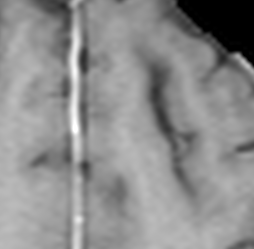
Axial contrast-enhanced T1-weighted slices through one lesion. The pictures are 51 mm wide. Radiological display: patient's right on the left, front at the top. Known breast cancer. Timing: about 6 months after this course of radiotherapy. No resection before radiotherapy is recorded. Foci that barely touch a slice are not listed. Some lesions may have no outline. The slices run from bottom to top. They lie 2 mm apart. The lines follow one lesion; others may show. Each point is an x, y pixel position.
Slice 1: the lesion has no outline here.
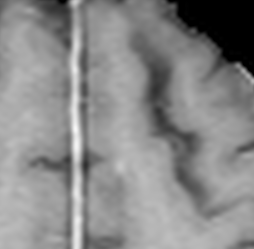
Slice 2: 5 × 4 mm, faint, (118, 168).
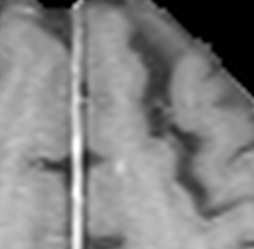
Slice 3: 4 mm, faint, (118, 169).
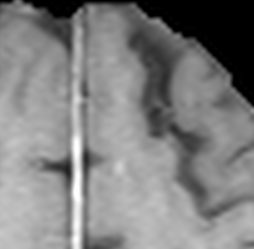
Slice 4: 6 × 5 mm, faint, (111, 172).
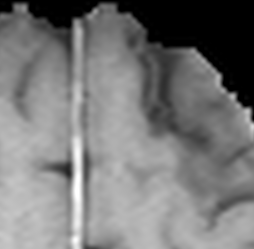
Slice 5: 5 × 5 mm, faint, (109, 173).
- There is a metastasis in the left frontal lobe.
- Overall size: 6 × 5 mm axially, 8 mm craniocaudally; volume 0.12 mL.